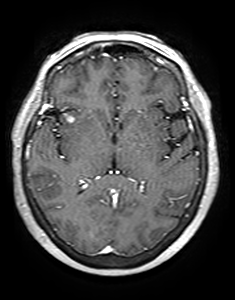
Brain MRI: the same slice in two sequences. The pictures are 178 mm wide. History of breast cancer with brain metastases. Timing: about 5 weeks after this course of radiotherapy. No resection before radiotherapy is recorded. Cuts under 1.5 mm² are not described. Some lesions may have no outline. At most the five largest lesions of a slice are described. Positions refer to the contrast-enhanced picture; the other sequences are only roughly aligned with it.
T1-weighted post-gadolinium image.
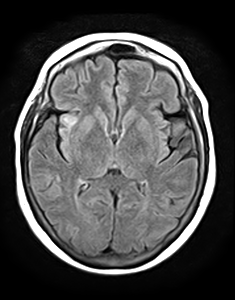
T2 FLAIR image.
{"lesion 1": "enhancing lesion in the right fronto-insular region, 12 × 8 mm, edema 14 × 8 mm beside it"}